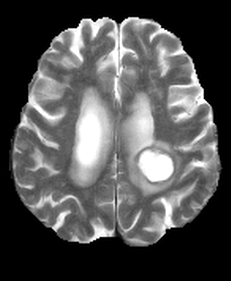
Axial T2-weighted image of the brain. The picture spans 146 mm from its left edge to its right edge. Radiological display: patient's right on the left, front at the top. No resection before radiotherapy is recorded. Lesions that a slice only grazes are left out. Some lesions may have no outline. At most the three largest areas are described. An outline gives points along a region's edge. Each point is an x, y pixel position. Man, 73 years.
Edema of 40 × 38 mm surrounds a 28 × 24 mm lesion in the left frontoparietal region. Extent of the bright signal: outline 153,135 160,139 168,140 176,148 179,154 183,158 183,171 182,176 178,182 167,191 150,198 144,198 128,182 125,166 125,156 128,153 140,150 136,156 134,162 141,174 152,185 159,185 168,181 175,173 175,168 177,165 173,157 168,152 164,150 160,150 155,147 143,148 149,142.